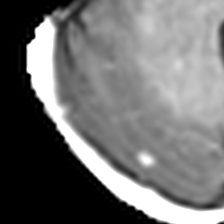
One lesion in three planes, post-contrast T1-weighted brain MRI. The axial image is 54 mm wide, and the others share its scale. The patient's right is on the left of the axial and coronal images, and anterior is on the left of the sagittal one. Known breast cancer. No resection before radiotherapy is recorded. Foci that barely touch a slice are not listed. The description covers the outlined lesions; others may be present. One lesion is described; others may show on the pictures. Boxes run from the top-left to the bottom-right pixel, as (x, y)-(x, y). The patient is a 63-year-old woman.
Axial: 5 × 4 mm, box (135, 148)-(156, 168).
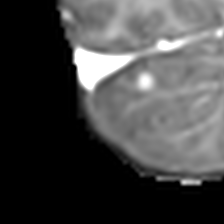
Coronal: 6 × 5 mm, box (135, 69)-(156, 90).
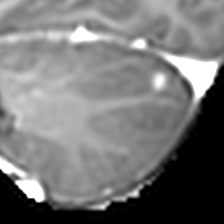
Sagittal: 6 × 6 mm, box (148, 69)-(169, 90).
{"lesion": "enhancing nodule near the tentorium on the right", "size": "5 × 4 mm axial, 5 mm high, 0.07 mL"}